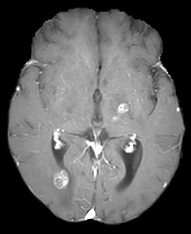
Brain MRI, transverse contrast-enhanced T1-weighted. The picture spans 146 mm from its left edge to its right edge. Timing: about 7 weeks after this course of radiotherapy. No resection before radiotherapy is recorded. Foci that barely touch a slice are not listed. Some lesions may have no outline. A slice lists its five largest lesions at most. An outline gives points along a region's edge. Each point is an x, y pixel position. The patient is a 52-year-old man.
- Two lesions are outlined on this slice.
- A metastasis, 16 × 14 mm, lies in the right parieto-occipital region. Position: outline 61,170 67,172 69,176 69,185 66,188 56,189 53,183 53,176.
- An enhancing metastasis in the left deep gray matter measures 10 × 9 mm. Position: outline 122,103 126,103 129,107 127,113 119,113 117,110 117,107.